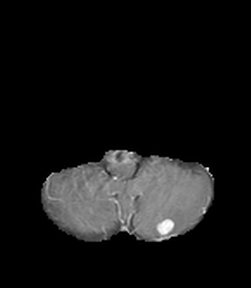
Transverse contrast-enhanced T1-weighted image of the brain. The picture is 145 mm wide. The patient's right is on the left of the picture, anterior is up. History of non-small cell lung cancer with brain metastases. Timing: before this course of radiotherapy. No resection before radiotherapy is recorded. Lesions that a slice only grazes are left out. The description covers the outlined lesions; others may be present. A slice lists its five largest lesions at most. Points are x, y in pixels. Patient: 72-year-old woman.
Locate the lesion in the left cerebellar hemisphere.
(164, 227).
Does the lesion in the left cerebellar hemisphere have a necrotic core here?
No necrotic core is outlined in it.